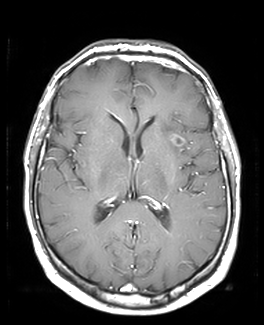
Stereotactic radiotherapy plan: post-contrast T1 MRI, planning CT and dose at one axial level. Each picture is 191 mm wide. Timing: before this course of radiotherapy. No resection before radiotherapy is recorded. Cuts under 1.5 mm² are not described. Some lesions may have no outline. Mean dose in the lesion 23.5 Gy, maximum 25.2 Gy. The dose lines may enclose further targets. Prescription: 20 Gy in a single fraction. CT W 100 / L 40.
A lesion, 15 × 9 mm, lies in the left subinsular region.
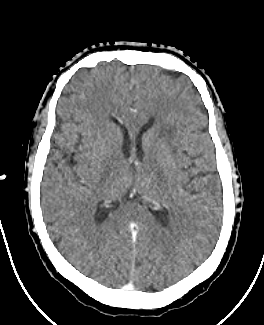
Planning CT at the same level.
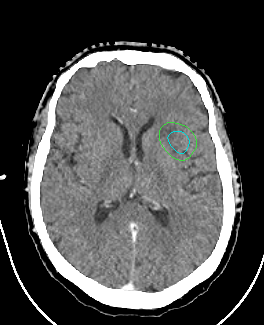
CT with isodose lines: the cyan line is the prescription dose and the green line half of it.
The prescription line encloses all or nearly all of the lesion on this slice. The prescription dose covers 95% of the lesion's volume. The half-dose line encloses 30 × 23 mm on this slice.